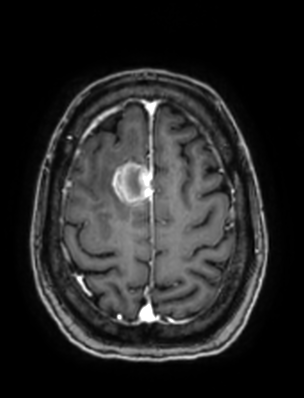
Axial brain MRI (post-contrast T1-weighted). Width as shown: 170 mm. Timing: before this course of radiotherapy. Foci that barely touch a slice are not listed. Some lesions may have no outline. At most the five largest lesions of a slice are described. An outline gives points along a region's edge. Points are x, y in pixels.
- A metastasis, 27 × 23 mm, lies in the right frontal lobe. Its center does not enhance, in keeping with necrosis. Position: outline 125,160 142,164 151,176 151,196 136,207 126,206 117,197 110,181 112,171.